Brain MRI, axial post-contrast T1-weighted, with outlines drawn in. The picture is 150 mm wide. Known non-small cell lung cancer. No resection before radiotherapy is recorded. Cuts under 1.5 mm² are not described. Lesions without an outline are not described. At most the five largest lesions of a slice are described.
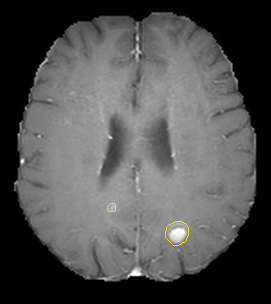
Yellow: tumor.
There is a faint lesion in the right parietal lobe, measuring 5 mm. An enhancing lesion in the left parietal lobe measures 14 × 12 mm.